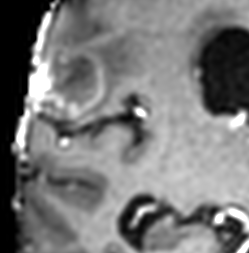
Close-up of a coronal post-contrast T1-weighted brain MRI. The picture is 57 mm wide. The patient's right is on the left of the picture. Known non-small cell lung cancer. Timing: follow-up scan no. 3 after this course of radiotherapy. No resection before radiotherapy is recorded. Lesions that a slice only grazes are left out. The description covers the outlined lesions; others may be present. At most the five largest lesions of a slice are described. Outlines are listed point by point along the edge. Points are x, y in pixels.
{"lesion 1": "centrally necrotic metastasis in the right frontoparietal region, 18 × 15 mm, necrotic center; outline 52,50 86,50 100,55 107,66 110,93 68,112 54,103 45,103 50,85 35,78"}